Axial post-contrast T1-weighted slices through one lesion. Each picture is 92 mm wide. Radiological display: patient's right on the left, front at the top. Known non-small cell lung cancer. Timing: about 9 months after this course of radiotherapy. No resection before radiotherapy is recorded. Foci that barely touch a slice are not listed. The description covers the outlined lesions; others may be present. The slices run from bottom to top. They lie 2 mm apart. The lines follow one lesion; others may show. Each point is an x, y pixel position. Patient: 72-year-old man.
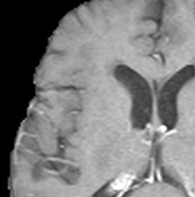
Slice 1: the lesion has no outline here.
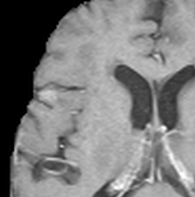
Slice 2: 9 × 7 mm, (46, 95).
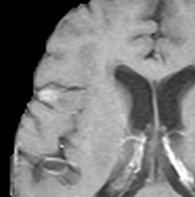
Slice 3: 10 × 7 mm, (45, 95).
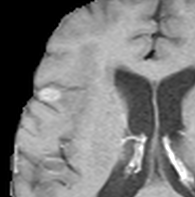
Slice 4: 11 × 7 mm, (48, 94).
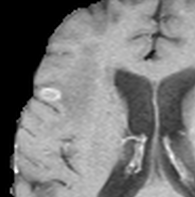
Slice 5: 11 × 8 mm, (48, 94).
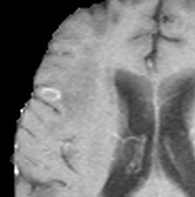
Slice 6: 10 × 7 mm, (50, 94).
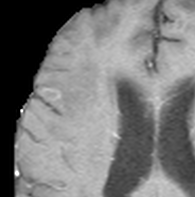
Slice 7: 10 × 7 mm, faint, (52, 94).
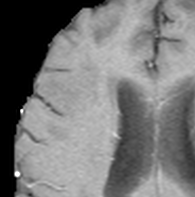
Slice 8: the lesion has no outline here.
There is an enhancing lesion in the right frontal lobe. Overall size: 11 × 8 mm axially, 13 mm craniocaudally; volume 0.61 mL.